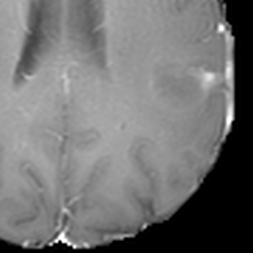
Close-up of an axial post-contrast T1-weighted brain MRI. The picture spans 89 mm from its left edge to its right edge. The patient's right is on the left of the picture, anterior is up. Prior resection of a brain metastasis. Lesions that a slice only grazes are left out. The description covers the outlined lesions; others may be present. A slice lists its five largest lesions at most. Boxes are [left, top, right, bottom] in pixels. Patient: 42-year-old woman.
Findings: Outlined tissue at the operated site, 25 × 17 mm, lies in the left cerebral hemisphere. Its center does not enhance. In the picture: box [149, 64, 218, 110].
Impression: Outlined tissue at the operated site in the left cerebral hemisphere.